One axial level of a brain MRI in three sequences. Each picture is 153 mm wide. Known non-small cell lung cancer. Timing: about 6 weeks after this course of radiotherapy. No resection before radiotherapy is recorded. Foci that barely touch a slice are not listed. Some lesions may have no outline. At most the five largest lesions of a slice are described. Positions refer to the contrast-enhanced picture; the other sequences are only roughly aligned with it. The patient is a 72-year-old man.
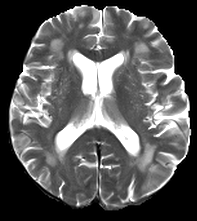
T2-weighted image.
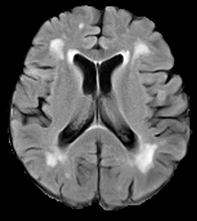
T2 FLAIR image.
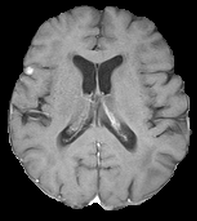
T1-weighted post-gadolinium image.
An enhancing nodule, 8 × 7 mm, lies in the right frontal lobe. T2/FLAIR-bright signal around it, in keeping with edema, spans 15 × 12 mm.